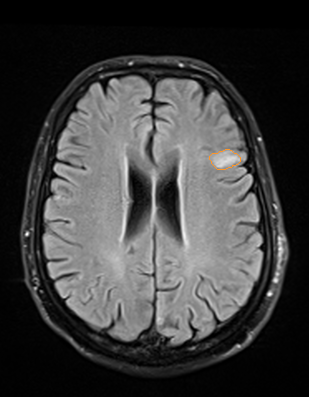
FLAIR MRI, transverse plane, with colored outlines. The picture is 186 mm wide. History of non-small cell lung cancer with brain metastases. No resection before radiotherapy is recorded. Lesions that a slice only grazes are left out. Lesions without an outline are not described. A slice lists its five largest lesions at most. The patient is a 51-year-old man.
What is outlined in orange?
FLAIR-bright signal (edema or treatment change), covering 1.5 cm² of this slice.